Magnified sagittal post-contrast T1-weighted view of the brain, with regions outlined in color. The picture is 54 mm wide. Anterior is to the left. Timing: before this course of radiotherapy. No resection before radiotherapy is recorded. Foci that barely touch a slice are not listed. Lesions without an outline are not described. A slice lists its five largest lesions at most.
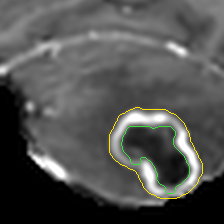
Yellow: tumor; green: necrotic core.
{"lesion 1": "metastasis in the left cerebellar hemisphere, 25 × 18 mm, rim-enhancing"}